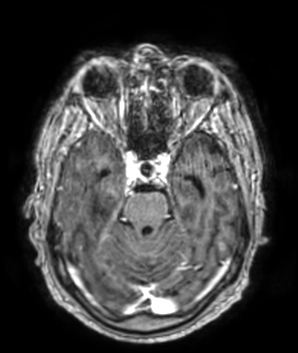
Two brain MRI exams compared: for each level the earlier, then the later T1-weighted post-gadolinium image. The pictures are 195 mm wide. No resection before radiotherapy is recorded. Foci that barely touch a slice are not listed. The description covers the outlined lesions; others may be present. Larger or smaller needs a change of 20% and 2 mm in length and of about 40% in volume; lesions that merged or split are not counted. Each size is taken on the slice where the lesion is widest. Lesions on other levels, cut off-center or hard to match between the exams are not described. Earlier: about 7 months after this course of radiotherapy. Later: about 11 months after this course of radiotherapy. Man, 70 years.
Level 1, earlier: lesion in the left temporal lobe, 9 mm.
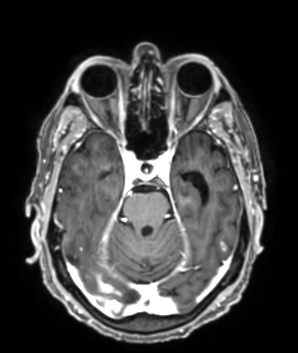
Level 1, later: the lesion in the left temporal lobe measures 9 mm against 9 mm before (volume 0.14 to 0.17 mL).
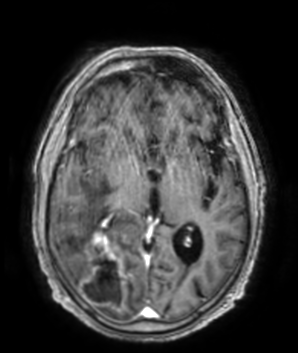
Level 2, earlier: lesion in the right cerebral hemisphere, 58 mm.
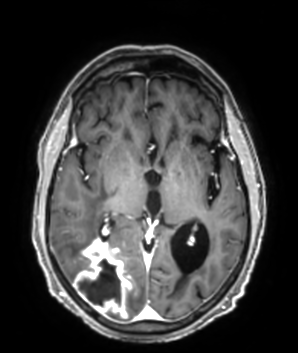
Level 2, later: the lesion in the right cerebral hemisphere measures 58 mm against 58 mm before (volume 43 to 52 mL).
Outlined metastases on the whole exam: two earlier, two now. Their volume is 52 mL, previously 44 mL.